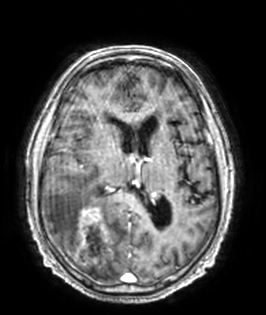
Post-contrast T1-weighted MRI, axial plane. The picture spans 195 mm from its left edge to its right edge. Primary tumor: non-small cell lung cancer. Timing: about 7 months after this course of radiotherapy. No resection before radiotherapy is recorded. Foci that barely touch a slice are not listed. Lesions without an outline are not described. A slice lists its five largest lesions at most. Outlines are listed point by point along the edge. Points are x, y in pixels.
A centrally necrotic metastasis, 49 × 32 mm, lies in the right cerebral hemisphere. A necrotic, non-enhancing core lies within it. In the picture: outline (88, 206) (101, 208) (115, 246) (113, 259) (99, 272) (78, 268) (72, 258) (79, 243) (79, 212).